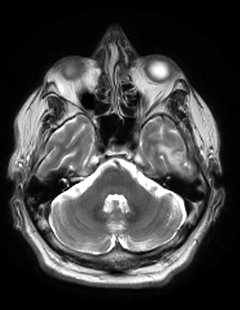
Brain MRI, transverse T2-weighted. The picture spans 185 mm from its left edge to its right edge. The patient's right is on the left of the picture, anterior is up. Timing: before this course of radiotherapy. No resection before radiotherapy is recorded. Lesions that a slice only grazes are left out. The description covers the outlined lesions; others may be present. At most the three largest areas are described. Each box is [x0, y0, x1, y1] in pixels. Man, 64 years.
A lesion of 9 × 8 mm in the left temporal lobe has surrounding bright signal, in keeping with edema, over 32 × 18 mm. Extent of the bright signal: box [158, 141, 189, 172].